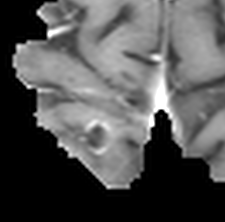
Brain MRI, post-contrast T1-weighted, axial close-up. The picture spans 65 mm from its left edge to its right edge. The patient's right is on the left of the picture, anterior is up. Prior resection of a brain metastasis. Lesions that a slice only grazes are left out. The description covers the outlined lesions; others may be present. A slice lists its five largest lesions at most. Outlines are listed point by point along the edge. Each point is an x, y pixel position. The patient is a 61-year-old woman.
A lesion, 12 × 11 mm, lies in the right frontoparietal region. Its enhancement is faint at this level. In the picture: outline (94, 119) (110, 121) (120, 135) (120, 142) (113, 150) (98, 155) (85, 149) (81, 136) (83, 126).